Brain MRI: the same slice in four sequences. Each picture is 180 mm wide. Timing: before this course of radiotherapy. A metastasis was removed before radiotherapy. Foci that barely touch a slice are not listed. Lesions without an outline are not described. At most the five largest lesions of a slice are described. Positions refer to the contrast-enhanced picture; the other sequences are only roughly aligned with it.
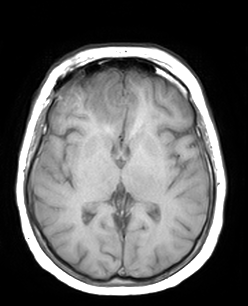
Pre-contrast T1-weighted image.
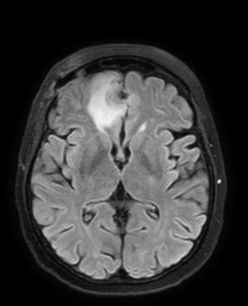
T2 FLAIR image.
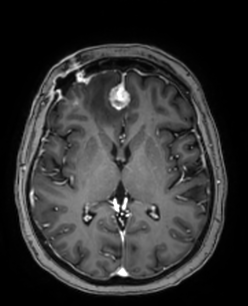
Contrast-enhanced T1-weighted image.
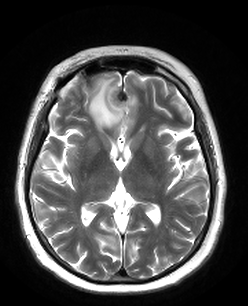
T2-weighted image.
An enhancing mass, 20 × 17 mm, lies in the paramedian frontal region. It is partly non-enhancing, probably from necrosis. Surrounding edema measures 41 × 30 mm on this slice.